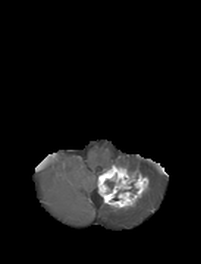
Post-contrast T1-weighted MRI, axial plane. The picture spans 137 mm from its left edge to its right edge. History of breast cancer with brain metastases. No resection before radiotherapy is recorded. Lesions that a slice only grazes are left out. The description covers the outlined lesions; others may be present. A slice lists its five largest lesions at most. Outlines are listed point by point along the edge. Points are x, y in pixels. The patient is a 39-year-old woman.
- An enhancing lesion in the left cerebellar hemisphere measures 38 × 32 mm. A small part of it does not enhance. Position: outline 115,164 131,172 151,176 151,187 141,201 129,209 116,210 104,205 98,195 98,174.